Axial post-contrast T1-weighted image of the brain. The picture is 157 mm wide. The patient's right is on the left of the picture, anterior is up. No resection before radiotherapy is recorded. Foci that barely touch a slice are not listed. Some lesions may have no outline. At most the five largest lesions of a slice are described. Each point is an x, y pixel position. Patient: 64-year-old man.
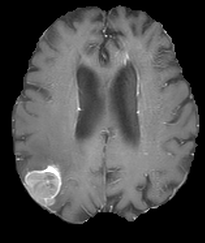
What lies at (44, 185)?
A metastasis in the right parieto-occipital region measures 33 × 30 mm. It is partly non-enhancing, probably from necrosis.
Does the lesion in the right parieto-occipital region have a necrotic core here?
Yes, a necrotic core is outlined in it.
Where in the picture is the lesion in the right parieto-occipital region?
(44, 185).